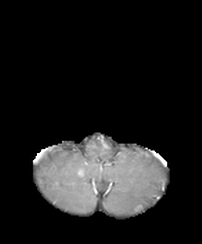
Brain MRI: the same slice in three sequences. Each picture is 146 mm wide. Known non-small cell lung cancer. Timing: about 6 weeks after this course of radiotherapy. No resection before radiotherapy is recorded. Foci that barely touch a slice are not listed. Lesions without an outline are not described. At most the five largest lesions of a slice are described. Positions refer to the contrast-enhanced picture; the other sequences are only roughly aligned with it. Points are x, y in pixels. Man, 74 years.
T1-weighted post-gadolinium image.
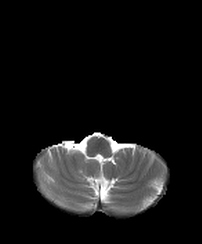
T2-weighted image.
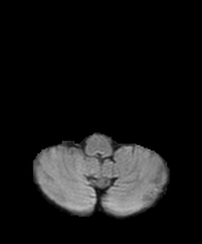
T2 FLAIR image.
A poorly enhancing lesion, 8 × 6 mm, lies in the right cerebellar hemisphere. Position: (80, 173). A lesion in the left cerebellar hemisphere measures 6 × 5 mm. It is faint on this slice. Location in the picture: (138, 207).